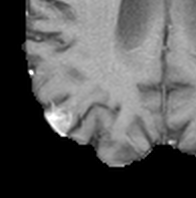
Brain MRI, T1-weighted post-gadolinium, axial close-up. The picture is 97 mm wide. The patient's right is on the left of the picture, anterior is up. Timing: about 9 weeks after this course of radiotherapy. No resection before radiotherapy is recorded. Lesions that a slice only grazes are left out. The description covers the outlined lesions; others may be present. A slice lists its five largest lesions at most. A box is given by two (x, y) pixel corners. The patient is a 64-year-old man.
There is an enhancing lesion in the right parieto-occipital region, measuring 15 × 13 mm. Location in the picture: box (44, 109)-(74, 137).